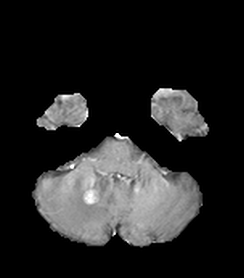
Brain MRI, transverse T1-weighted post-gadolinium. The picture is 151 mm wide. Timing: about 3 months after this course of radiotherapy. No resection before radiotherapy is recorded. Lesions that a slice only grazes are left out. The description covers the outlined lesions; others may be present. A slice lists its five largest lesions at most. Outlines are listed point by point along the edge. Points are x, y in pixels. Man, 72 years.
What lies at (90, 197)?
In the right cerebellar hemisphere there is a metastasis, 12 × 12 mm.
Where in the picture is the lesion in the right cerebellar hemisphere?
Outline 90,188 99,191 100,201 94,206 86,206 82,201 82,193.